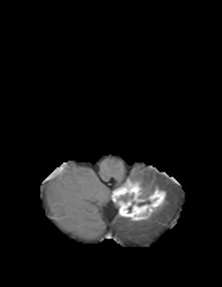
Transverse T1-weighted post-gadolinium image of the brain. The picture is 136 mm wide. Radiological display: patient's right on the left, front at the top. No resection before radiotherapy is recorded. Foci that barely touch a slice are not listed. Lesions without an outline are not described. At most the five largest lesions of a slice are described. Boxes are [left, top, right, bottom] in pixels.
- There is a metastasis in the left cerebellar hemisphere, measuring 34 × 27 mm. A small part of it does not enhance. Position: box [112, 179, 167, 221].